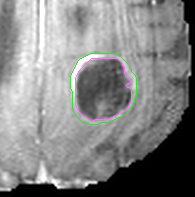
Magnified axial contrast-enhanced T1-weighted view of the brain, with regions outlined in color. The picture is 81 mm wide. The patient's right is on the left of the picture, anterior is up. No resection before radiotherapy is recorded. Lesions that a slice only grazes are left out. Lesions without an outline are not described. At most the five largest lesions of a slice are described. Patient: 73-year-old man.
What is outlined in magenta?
The necrotic core, 28 × 25 mm.
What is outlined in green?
A centrally necrotic metastasis, 32 × 29 mm, lies in the left frontoparietal region. It enhances as a rim around a necrotic center.